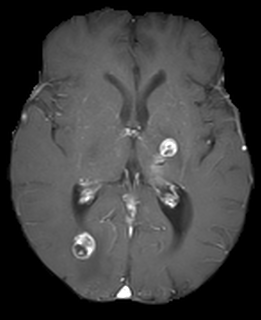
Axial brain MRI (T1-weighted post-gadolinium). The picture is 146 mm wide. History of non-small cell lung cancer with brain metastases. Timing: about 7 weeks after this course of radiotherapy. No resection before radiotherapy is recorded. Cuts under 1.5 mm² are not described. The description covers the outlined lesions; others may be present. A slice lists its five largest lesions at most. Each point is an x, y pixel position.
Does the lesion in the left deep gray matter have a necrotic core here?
No necrotic core is outlined in it.
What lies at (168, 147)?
An enhancing metastasis in the left deep gray matter measures 13 × 11 mm.
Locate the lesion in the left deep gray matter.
(168, 147).